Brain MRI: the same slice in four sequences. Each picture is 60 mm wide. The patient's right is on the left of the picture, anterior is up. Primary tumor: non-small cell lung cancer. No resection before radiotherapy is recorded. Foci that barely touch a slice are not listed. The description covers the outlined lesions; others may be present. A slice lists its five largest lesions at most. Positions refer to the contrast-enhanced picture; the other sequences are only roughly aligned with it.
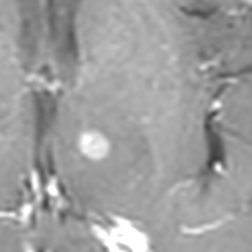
Contrast-enhanced T1-weighted image.
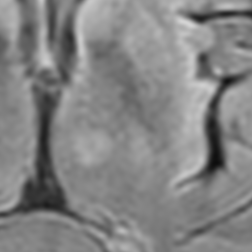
FLAIR image.
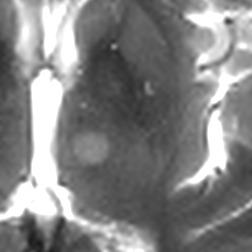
T2-weighted image.
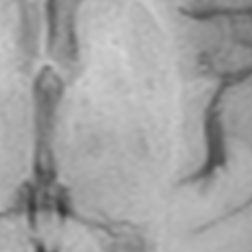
Unenhanced T1-weighted image.
{"lesion 1": "enhancing metastasis in the left deep gray matter, 10 × 8 mm, edema 9 × 4 mm beside it"}